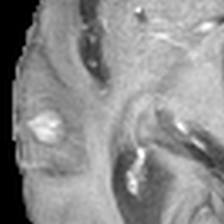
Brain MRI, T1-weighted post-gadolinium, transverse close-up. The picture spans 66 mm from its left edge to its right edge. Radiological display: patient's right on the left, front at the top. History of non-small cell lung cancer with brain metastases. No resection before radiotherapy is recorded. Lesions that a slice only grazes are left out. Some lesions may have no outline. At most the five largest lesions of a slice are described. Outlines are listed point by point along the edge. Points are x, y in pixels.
{"lesion 1": "metastatic lesion in the right temporal lobe, 11 × 11 mm; outline 42,110 56,111 63,122 62,138 52,144 40,144 26,126"}